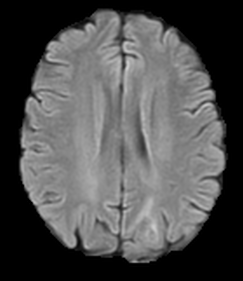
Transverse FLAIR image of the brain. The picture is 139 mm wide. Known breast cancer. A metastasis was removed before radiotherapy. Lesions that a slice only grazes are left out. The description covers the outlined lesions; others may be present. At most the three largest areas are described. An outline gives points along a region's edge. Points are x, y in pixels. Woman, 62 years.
{"edema 1": "25 × 15 mm in the left parieto-occipital region; outline 146,197 151,197 153,199 152,215 158,221 159,224 158,237 154,240 153,238 157,229 153,221 148,216 144,216 140,218 134,224 134,227 132,226 134,216 141,207"}